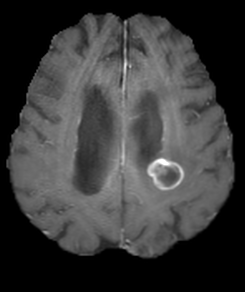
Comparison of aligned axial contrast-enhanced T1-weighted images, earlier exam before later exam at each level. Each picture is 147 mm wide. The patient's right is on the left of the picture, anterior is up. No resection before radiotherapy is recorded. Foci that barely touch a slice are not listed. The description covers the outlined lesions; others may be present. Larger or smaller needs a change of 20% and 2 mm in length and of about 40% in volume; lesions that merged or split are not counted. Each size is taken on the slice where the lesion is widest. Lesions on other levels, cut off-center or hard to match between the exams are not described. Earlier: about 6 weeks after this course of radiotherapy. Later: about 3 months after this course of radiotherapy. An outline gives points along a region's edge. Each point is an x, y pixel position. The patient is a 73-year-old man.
Level 1, earlier: lesion in the left frontoparietal region, 24 mm, outline (159, 157) (178, 163) (184, 171) (181, 184) (171, 191) (156, 189) (146, 174) (148, 164).
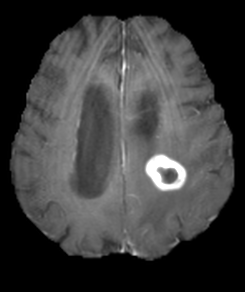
Level 1, later: the lesion in the left frontoparietal region measures 28 mm, previously 24 mm (volume 6.2 to 8.7 mL), outline (158, 152) (179, 161) (188, 170) (188, 180) (182, 190) (175, 193) (159, 193) (149, 182) (144, 173) (144, 165).
Outlined metastases on the whole exam: one earlier, one now. Their total volume went from 6.2 to 8.7 mL.